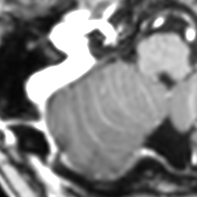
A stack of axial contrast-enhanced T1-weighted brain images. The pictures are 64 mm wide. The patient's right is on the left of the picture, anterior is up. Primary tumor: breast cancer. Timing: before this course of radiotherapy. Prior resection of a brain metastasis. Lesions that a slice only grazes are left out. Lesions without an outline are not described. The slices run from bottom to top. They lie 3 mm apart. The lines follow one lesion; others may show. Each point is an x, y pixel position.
Slice 1: the lesion has no outline here.
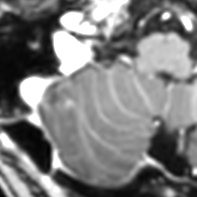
Slice 2: 11 mm long and up to 4 mm thick, faint, (66, 103).
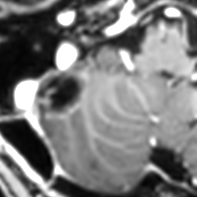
Slice 3: 20 mm from end to end in two parts, faint, parts at (85, 97) and (83, 74).
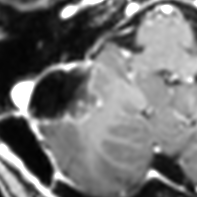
Slice 4: 25 mm long and up to 4 mm thick, faint, (90, 86).
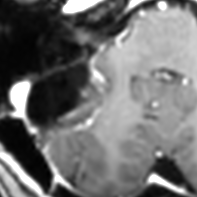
Slice 5: 23 mm from end to end in two parts, parts at (92, 118) and (97, 78).
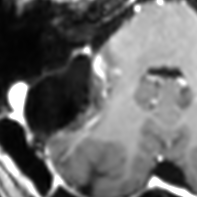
Slice 6: 27 mm from end to end in two parts, parts at (90, 124) and (100, 70).
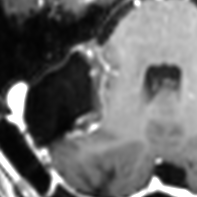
Slice 7: 31 mm from end to end in three parts, parts at (87, 131) and (82, 48) and (104, 63).
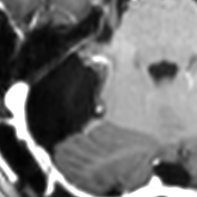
Slice 8: 27 mm from end to end in two parts, parts at (92, 125) and (97, 58).
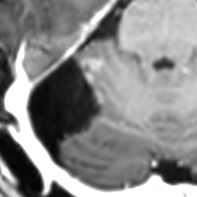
Slice 9: 9 × 7 mm, (93, 65).
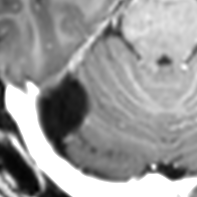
Slice 10: the lesion has no outline here.
Findings: There is enhancing tissue at the site of surgery over the right cerebellar hemisphere. It extends over 31 mm in the axial plane and 24 mm in height; volume 1.1 mL.